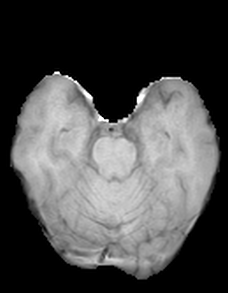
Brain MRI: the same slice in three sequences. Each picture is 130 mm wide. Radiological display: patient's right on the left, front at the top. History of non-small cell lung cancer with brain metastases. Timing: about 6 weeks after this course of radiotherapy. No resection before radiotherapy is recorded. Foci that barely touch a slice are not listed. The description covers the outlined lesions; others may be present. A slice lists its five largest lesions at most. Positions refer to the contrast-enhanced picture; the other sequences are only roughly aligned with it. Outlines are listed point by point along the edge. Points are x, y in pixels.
Unenhanced T1-weighted image.
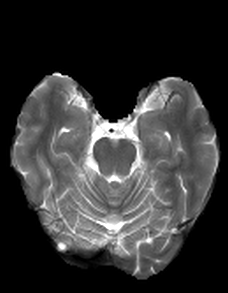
T2-weighted image.
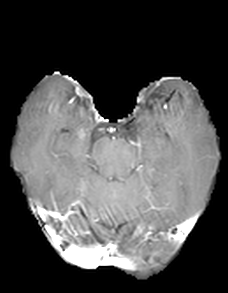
Post-contrast T1-weighted image.
Findings: In the right temporal lobe there is an enhancing metastasis, 6 × 5 mm. Location in the picture: outline 82,127 87,135 83,140 76,135.
Impression: Metastasis in the right temporal lobe.